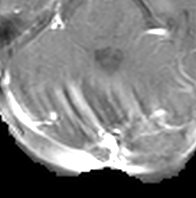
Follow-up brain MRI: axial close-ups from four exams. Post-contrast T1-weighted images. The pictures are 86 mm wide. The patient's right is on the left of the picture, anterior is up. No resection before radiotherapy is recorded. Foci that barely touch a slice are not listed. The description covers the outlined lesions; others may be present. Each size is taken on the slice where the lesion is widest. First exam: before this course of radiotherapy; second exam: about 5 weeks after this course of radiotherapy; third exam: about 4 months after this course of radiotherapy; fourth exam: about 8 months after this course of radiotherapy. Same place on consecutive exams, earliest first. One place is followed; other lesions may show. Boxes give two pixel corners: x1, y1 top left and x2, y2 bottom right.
First exam: 5 × 4 mm, 0.11 mL, box x1=49 y1=110 x2=58 y2=120.
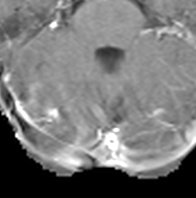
Second exam: 10 × 7 mm, 0.28 mL, box x1=45 y1=104 x2=63 y2=122.
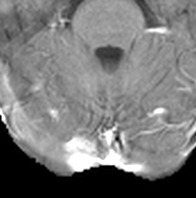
Third exam: 6 × 5 mm, 0.12 mL, box x1=49 y1=108 x2=58 y2=120.
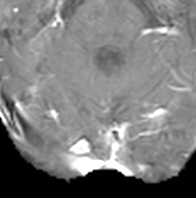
Fourth exam: 8 × 5 mm, 0.10 mL, box x1=47 y1=107 x2=60 y2=121.
A lesion near the tentorium on the right is followed. On the second exam, it is larger: 10 mm, previously 5 mm. On the third exam, it is smaller: 6 mm, previously 10 mm. On the fourth exam, it measures 8 mm, previously 6 mm (volume 0.12 to 0.10 mL).